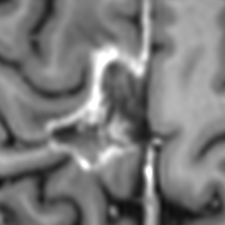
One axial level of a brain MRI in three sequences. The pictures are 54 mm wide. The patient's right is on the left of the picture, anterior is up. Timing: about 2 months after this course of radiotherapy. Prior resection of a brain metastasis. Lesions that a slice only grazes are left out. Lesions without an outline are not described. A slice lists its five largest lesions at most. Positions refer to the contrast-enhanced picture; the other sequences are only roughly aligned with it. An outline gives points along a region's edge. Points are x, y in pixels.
Post-contrast T1-weighted image.
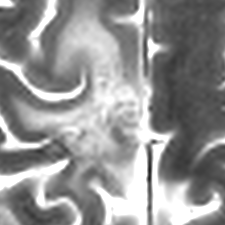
T2-weighted image.
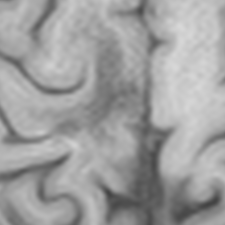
Unenhanced T1-weighted image.
{"lesion 1": "enhancing tissue at the site of surgery over the right frontoparietal region, 33 × 23 mm, non-enhancing center, edema 21 × 17 mm beside it; outline (124, 42) (143, 58) (144, 74) (137, 77) (121, 62) (113, 62) (103, 80) (102, 99) (107, 112) (119, 121) (124, 137) (135, 141) (135, 151) (99, 173) (84, 173) (70, 157) (49, 155) (50, 137) (44, 125) (50, 119) (68, 116) (89, 95) (91, 52) (100, 44)"}